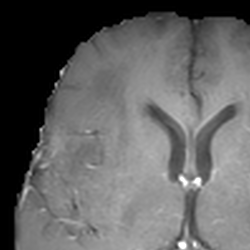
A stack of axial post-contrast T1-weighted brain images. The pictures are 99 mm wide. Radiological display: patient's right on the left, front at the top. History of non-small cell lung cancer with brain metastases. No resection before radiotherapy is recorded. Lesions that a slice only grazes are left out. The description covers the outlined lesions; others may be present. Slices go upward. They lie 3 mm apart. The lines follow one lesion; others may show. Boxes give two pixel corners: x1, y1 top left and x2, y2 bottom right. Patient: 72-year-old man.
Slice 1: the lesion has no outline here.
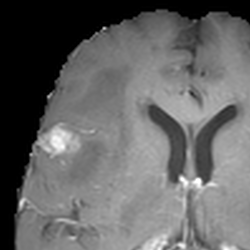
Slice 2: 18 × 14 mm, box x1=39 y1=124 x2=83 y2=157.
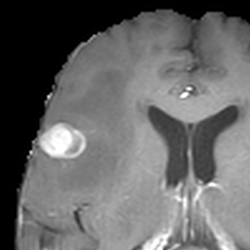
Slice 3: 20 × 15 mm, box x1=39 y1=123 x2=88 y2=160.
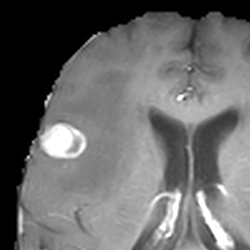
Slice 4: 20 × 15 mm, box x1=39 y1=123 x2=88 y2=161.
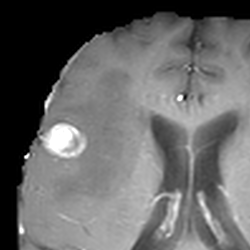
Slice 5: 23 × 18 mm, box x1=42 y1=120 x2=88 y2=173.
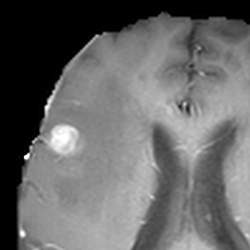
Slice 6: 20 × 16 mm, box x1=39 y1=120 x2=85 y2=163.
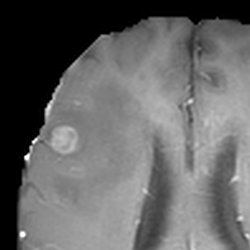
Slice 7: 13 × 12 mm, box x1=52 y1=125 x2=80 y2=153.
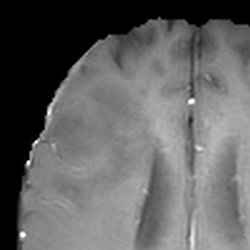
Slice 8: the lesion has no outline here.
The images show an enhancing metastasis in the right frontal lobe. Overall size: 23 × 18 mm axially, 18 mm craniocaudally; volume 3.5 mL.